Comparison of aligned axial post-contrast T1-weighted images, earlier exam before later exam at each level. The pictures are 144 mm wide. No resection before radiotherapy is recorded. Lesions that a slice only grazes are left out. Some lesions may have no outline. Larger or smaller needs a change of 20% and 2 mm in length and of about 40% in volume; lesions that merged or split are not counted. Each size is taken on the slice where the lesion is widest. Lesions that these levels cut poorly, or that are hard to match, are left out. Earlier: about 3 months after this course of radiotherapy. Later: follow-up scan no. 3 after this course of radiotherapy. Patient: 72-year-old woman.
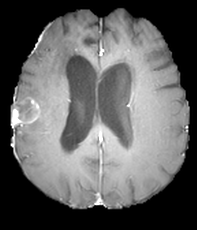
Level 1, earlier: lesion in the right frontoparietal region, 24 mm, faint.
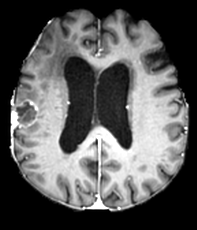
Level 1, later: the lesion in the right frontoparietal region measures 22 mm against 24 mm before (volume 4.8 to 3.7 mL).
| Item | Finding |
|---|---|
| Lesions described | 1 |